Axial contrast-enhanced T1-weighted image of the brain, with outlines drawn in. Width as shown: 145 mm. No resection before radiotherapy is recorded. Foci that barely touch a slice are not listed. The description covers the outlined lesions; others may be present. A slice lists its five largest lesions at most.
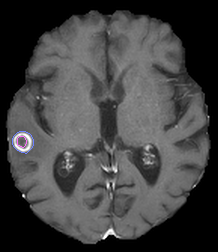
Blue: tumor; magenta: necrotic core.
{"lesion 1": "metastatic lesion in the right temporal lobe, 15 × 14 mm, necrotic center"}